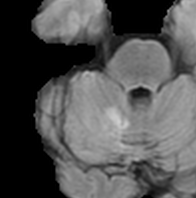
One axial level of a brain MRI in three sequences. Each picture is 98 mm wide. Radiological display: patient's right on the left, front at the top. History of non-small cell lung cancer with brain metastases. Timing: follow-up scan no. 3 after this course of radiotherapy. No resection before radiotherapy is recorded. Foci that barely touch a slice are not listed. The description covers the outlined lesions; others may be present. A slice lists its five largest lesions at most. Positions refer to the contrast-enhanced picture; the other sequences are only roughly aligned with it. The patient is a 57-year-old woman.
T2 FLAIR image.
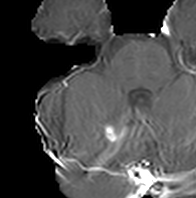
T1-weighted post-gadolinium image.
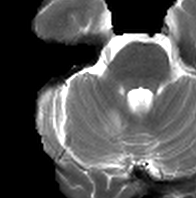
T2-weighted image.
There is an enhancing nodule in the right cerebellar hemisphere, measuring 10 × 7 mm. T2/FLAIR-bright signal around it, in keeping with edema, spans 17 × 10 mm.